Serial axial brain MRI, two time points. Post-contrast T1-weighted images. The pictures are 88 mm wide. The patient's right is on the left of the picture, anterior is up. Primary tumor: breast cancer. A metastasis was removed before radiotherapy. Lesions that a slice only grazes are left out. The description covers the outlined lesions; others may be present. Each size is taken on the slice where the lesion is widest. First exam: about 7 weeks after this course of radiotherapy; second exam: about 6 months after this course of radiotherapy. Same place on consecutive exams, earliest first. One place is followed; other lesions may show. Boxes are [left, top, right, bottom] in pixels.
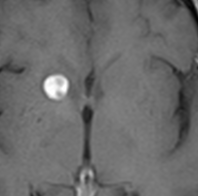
First exam: 14 × 11 mm, 1.4 mL, box [42, 73, 69, 101].
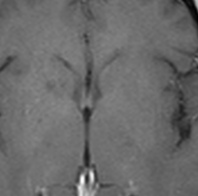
Second exam: no lesion outlined at this place.
{"lesion": "lesion in the right cerebral hemisphere", "second exam": "is not outlined any more (14 mm before)"}